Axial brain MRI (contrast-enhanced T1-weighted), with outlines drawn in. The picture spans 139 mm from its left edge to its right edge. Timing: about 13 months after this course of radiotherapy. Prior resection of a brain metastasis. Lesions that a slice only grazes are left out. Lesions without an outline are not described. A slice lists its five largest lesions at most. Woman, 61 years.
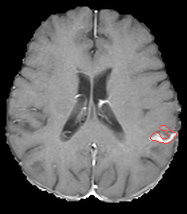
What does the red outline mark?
In the left temporoparietal region there is enhancing tissue at the site of surgery, 19 × 13 mm.